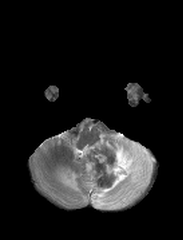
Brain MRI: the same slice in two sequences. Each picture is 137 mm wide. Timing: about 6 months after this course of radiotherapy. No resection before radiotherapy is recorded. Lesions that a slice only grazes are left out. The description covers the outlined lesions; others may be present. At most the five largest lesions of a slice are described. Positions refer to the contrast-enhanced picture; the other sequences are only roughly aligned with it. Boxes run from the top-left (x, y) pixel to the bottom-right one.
T2-weighted image.
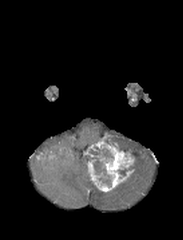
Contrast-enhanced T1-weighted image.
Findings: There is an enhancing mass in the left cerebellar hemisphere, measuring 42 × 38 mm. It is partly non-enhancing, probably from necrosis. T2/FLAIR-bright signal around it, in keeping with edema, spans 59 × 44 mm. In the picture: box (82, 140) to (136, 192).
Impression: Metastasis in the left cerebellar hemisphere.